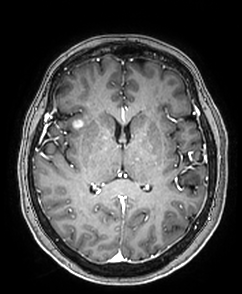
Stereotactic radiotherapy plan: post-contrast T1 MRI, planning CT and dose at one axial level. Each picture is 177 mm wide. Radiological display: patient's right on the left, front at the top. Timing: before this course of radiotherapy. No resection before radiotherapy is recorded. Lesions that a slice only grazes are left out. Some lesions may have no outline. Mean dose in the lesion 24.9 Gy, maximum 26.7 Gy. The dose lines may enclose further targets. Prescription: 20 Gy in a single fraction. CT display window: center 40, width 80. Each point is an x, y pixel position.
There is a metastasis in the right fronto-insular region, measuring 10 × 10 mm. Location in the picture: (77, 124).
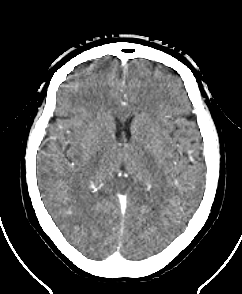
Planning CT at the same level.
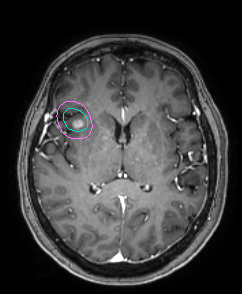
MRI with isodose lines: the cyan line is the prescription dose and the magenta line half of it.
On this slice all or nearly all of the lesion lies inside the prescription line. The prescription dose covers 98% of the lesion's volume. The half-dose line encloses 30 × 24 mm on this slice.